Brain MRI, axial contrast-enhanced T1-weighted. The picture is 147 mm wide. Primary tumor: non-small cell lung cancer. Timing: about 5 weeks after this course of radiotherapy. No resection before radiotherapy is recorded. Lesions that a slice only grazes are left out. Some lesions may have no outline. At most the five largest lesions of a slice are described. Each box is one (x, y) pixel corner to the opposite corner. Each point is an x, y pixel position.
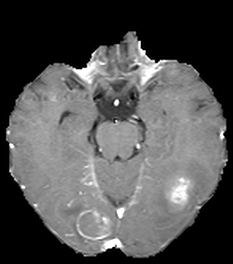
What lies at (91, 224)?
An enhancing lesion near the tentorium on the right measures 23 × 19 mm. Its center does not enhance, in keeping with necrosis.
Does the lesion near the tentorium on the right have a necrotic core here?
Yes, a necrotic core is outlined in it.
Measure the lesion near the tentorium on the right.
About 23 × 19 mm.